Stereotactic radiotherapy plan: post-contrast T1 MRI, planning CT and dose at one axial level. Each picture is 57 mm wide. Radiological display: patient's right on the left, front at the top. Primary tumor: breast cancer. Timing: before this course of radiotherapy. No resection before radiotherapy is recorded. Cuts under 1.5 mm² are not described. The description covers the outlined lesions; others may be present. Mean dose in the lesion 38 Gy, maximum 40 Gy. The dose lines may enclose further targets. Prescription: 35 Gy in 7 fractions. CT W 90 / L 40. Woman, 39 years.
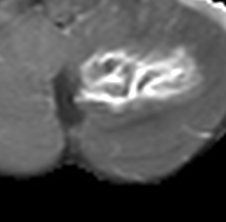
In the left cerebellar hemisphere there is an enhancing mass, 33 × 20 mm. It is partly non-enhancing, probably from necrosis.
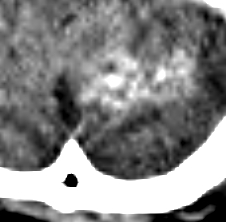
Planning CT at the same level.
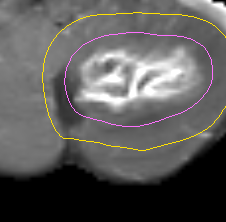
MRI with isodose lines: the magenta line is the prescription dose and the yellow line half of it.
On this slice all or nearly all of the lesion lies inside the prescription line. The prescription dose covers 100% of the lesion's volume.